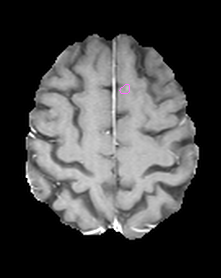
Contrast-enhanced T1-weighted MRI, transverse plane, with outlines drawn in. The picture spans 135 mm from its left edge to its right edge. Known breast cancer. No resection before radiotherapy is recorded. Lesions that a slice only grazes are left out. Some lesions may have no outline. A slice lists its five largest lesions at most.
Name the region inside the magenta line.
There is a lesion in the left frontal lobe, measuring 7 × 5 mm. It barely stands out from the surrounding brain here.